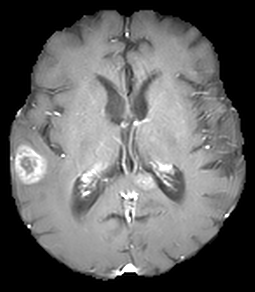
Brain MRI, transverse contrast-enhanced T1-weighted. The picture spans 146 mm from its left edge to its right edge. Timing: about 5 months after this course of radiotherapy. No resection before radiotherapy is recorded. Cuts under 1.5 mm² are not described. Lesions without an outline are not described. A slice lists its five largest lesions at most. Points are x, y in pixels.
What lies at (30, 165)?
An enhancing metastasis, 24 × 20 mm, lies in the right temporal lobe. It has a non-enhancing center.
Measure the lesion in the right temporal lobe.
About 24 × 20 mm.
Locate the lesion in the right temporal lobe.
(30, 165).